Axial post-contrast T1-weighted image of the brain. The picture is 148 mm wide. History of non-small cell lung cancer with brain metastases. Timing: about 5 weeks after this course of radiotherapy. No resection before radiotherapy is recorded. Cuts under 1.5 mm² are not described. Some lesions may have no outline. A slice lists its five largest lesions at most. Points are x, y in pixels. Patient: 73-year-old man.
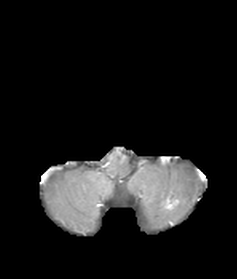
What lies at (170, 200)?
An enhancing metastasis in the left cerebellar hemisphere measures 13 × 11 mm. It has a non-enhancing center.
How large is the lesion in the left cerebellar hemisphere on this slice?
About 13 × 11 mm.